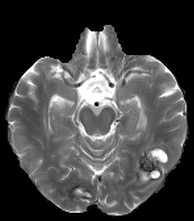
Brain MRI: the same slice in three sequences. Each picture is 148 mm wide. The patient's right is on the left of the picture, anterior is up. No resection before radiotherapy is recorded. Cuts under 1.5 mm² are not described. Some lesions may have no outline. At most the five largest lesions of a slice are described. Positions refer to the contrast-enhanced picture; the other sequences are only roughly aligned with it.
T2-weighted image.
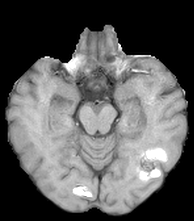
Pre-contrast T1-weighted image.
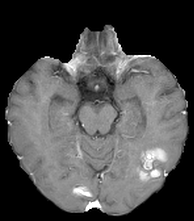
T1-weighted post-gadolinium image.
{"lesion 1": "metastasis in the left temporo-occipital region, 17 × 13 mm"}